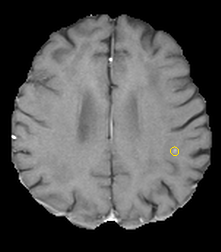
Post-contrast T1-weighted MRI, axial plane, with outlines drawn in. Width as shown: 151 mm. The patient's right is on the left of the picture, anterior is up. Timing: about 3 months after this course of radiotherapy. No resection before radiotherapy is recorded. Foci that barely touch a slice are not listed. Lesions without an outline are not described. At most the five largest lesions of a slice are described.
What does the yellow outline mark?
In the left frontoparietal region there is a poorly enhancing lesion, 6 × 5 mm.